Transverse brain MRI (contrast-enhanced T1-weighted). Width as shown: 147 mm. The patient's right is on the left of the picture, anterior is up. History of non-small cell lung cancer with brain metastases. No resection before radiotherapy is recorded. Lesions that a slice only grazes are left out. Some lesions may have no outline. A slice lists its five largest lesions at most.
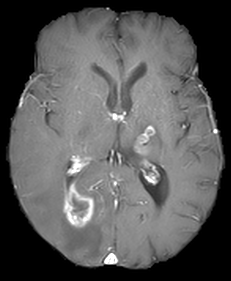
- Two lesions are outlined on this slice.
- There is an enhancing lesion in the right parieto-occipital region, measuring 30 × 21 mm. It has a non-enhancing center.
- In the left deep gray matter there is an enhancing lesion, 10 × 8 mm.